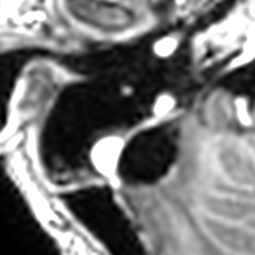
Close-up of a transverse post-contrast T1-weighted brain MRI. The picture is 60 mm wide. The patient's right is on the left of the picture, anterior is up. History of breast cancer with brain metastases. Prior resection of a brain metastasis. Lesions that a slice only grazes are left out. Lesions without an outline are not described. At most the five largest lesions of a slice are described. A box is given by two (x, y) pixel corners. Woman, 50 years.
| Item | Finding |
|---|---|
| Lesion 1 | outlined tissue at the operated site at the surface of the right cerebellar hemisphere, 6 × 3 mm, faint; box (160, 166)-(177, 185) |